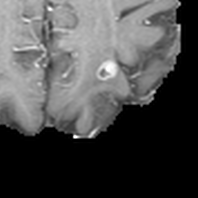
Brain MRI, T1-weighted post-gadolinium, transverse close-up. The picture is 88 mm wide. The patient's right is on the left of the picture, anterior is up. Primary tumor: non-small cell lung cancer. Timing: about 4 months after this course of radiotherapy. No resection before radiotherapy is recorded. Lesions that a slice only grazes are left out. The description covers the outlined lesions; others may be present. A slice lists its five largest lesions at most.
{"lesion 1": "enhancing nodule in the left parietal lobe, 12 × 9 mm, necrotic center"}